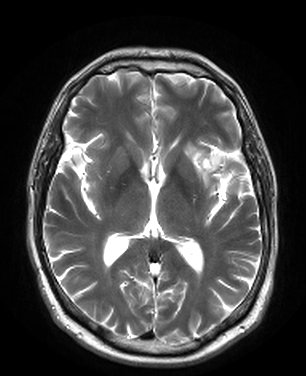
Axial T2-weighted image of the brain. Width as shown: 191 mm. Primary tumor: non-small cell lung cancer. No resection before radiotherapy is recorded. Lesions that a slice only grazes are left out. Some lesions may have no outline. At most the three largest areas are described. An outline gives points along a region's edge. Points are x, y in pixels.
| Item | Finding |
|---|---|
| Edema 1 | 34 × 22 mm in the left subinsular region; outline 187,139 208,144 214,151 219,150 224,156 221,168 211,174 214,184 208,189 198,179 193,166 184,154 184,143, except outline 195,149 203,149 210,154 215,163 214,167 204,170 197,166 192,161 192,152 |